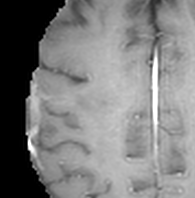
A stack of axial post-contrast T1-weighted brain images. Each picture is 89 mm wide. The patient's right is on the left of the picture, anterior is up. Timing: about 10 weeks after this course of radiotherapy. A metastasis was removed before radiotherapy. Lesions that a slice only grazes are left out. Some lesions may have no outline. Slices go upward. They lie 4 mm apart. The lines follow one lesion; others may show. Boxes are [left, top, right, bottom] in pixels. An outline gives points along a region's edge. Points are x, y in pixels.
Slice 1: the lesion has no outline here.
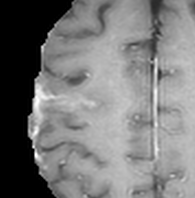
Slice 2: 24 mm long and up to 8 mm thick, faint, box [45, 91, 96, 111].
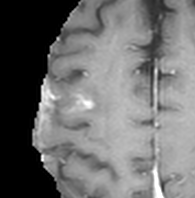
Slice 3: 22 × 13 mm, faint, box [52, 89, 98, 115].
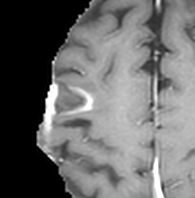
Slice 4: 18 mm long and up to 5 mm thick, outline 62,85 74,85 92,92 96,106 85,113 79,113 72,116 60,116 60,111 66,109 78,109 84,106 87,103 79,94 75,94.
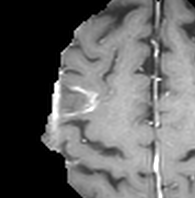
Slice 5: 21 mm long and up to 6 mm thick, outline 62,85 86,87 100,94 102,96 102,102 99,108 85,116 59,115 61,110 72,111 74,109 84,109 89,105 89,100 78,89 63,89.
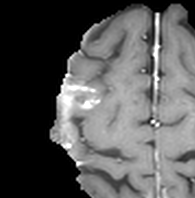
Slice 6: 18 × 17 mm, box [72, 82, 105, 118].
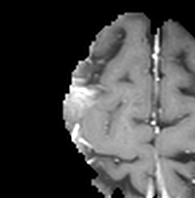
Slice 7: 19 × 13 mm, box [65, 87, 98, 122].
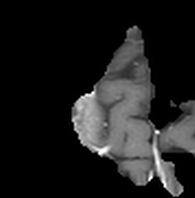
Slice 8: the lesion has no outline here.
{"lesion": "enhancing tissue at the operated site over the right frontoparietal region", "size": "24 mm in the axial plane and 27 mm in height, 3.5 mL"}